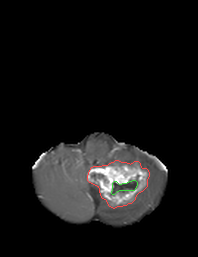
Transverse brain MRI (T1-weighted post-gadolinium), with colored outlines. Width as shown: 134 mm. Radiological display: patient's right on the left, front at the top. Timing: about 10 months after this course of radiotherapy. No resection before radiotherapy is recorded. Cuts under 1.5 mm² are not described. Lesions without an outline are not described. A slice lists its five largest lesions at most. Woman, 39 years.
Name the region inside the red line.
An enhancing lesion, 42 × 31 mm, lies in the left cerebellar hemisphere. It is partly non-enhancing, probably from necrosis.
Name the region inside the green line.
The necrotic core, 19 × 11 mm.